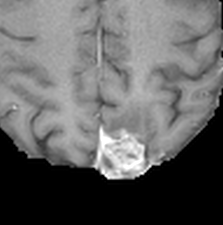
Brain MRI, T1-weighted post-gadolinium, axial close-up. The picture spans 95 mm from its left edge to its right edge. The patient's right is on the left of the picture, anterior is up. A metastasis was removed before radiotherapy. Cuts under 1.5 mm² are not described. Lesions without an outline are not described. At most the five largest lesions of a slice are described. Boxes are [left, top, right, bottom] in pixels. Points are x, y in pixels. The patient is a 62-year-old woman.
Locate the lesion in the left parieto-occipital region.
Box [93, 127, 161, 180].
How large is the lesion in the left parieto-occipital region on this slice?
About 30 × 23 mm.
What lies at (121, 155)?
Enhancing tissue at the site of surgery, 30 × 23 mm, lies in the left parieto-occipital region. Its center does not enhance.